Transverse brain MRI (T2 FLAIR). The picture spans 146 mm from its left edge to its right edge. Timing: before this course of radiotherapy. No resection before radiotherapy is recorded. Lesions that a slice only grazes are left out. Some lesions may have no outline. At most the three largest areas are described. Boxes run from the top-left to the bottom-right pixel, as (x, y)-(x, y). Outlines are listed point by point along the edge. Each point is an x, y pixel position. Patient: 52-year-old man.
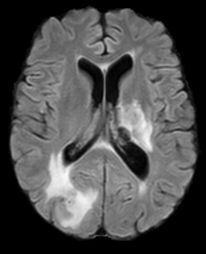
Findings: Bright signal of 37 × 19 mm, edema or treatment change, lies around an 18 × 16 mm lesion in the right parieto-occipital region. Extent of the bright signal: box (60, 188)-(100, 229). Bright signal of 38 × 20 mm, edema or treatment change, lies around a 17 × 15 mm lesion in the left deep gray matter. Extent of the bright signal: outline (133, 100) (139, 101) (143, 112) (139, 109) (133, 107) (124, 114) (122, 119) (125, 125) (128, 125) (132, 128) (138, 128) (141, 126) (145, 119) (145, 116) (153, 123) (153, 132) (151, 134) (152, 149) (149, 151) (141, 149) (132, 140) (129, 132) (120, 123) (118, 119) (118, 110) (120, 106) (124, 104) (131, 104). A further patch of bright signal, 34 × 20 mm, borders the lesion in the right parieto-occipital region. Extent of the bright signal: box (45, 154)-(72, 200).
Impression: Perilesional edema.